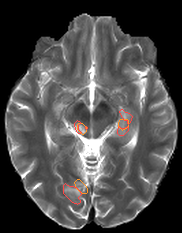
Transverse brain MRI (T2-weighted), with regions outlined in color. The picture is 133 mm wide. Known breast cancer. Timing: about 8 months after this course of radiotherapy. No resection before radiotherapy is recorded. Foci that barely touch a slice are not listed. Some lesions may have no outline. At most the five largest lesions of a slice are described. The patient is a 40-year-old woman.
Orange: tumor; red: edema.
{"outlined lesions": 3, "lesion 1": "lesion near the tentorium on the right, 12 × 6 mm, edema 17 × 10 mm", "lesion 2": "metastasis on the right, 8 × 6 mm, edema 9 × 4 mm beside it", "lesion 3": "lesion in the left cerebral hemisphere, 8 × 7 mm, edema 12 × 6 mm beside it"}